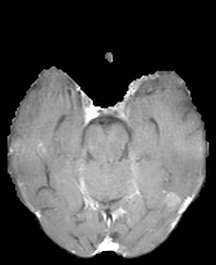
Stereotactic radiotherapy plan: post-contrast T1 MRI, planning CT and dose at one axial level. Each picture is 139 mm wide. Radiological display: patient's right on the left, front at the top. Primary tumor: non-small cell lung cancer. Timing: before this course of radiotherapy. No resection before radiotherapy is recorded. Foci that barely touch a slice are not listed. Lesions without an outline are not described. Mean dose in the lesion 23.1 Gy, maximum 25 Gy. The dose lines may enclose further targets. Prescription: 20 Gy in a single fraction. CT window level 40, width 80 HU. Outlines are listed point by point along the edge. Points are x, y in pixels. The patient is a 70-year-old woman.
Near the tentorium on the left there is a lesion, 14 × 12 mm. It is faint on this slice. In the picture: outline 163,190 174,190 181,197 181,202 176,208 169,209 167,207 162,197.
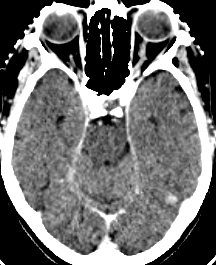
Planning CT at the same level.
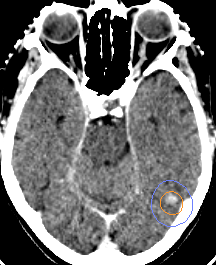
CT with isodose lines: the orange line is the prescription dose and the blue line half of it.
- The prescription line encloses all or nearly all of the lesion on this slice.
- The prescription dose covers 89% of the lesion's volume.
- The half-dose line encloses 30 × 27 mm on this slice.